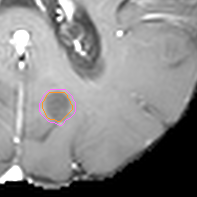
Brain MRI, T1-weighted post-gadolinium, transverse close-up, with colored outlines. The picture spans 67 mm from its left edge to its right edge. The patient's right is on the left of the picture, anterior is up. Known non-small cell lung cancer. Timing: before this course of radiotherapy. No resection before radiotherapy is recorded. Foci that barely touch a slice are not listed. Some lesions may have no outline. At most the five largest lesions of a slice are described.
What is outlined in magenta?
In the left parieto-occipital region there is a lesion, 12 × 12 mm.
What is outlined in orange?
The necrotic core, 10 × 10 mm.